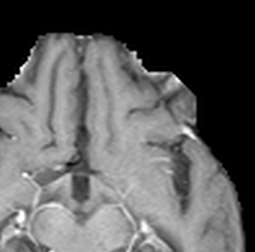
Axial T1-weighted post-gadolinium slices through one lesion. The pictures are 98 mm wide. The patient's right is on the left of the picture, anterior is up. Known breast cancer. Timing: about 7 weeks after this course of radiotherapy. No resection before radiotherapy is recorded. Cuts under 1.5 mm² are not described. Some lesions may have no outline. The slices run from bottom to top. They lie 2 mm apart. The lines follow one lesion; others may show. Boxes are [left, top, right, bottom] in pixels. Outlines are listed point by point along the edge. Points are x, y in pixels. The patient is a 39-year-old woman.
Slice 1: the lesion has no outline here.
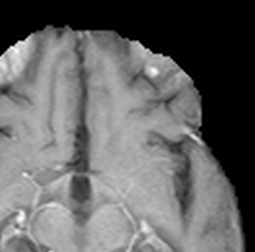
Slice 2: 6 × 4 mm, outline 151,66 160,70 157,77 148,77 145,74 145,69.
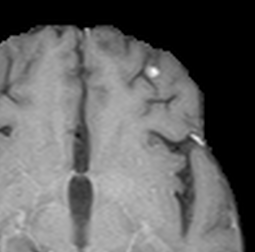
Slice 3: 6 × 5 mm, outline 151,66 160,70 160,76 156,80 151,80 145,74 145,69.
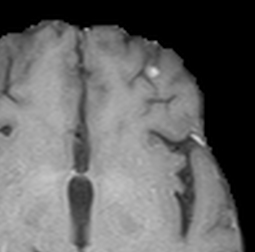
Slice 4: 6 × 4 mm, outline 151,66 160,70 157,77 148,77 145,74 145,69.
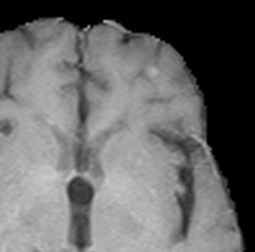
Slice 5: 4 mm, faint, box [147, 67, 157, 77].
{"lesion": "enhancing lesion at the surface of the left frontal lobe", "size": "6 × 5 mm axial, 8 mm high, 0.16 mL"}